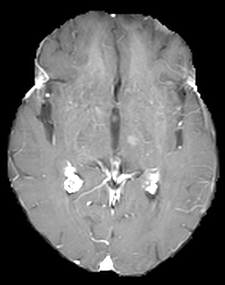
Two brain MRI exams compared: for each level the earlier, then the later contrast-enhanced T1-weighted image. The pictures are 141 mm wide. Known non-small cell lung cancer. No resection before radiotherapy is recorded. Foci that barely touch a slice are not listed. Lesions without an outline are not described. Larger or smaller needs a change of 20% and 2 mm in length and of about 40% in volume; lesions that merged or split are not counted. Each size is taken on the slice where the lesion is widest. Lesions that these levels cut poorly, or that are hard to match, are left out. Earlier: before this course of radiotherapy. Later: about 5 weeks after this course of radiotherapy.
Level 1, earlier: lesion in the left deep gray matter, 10 mm, faint.
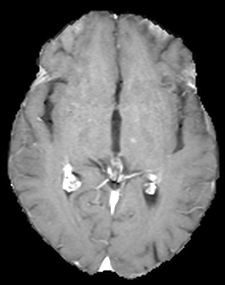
Level 1, later: the lesion in the left deep gray matter decreased from 10 to 5 mm.
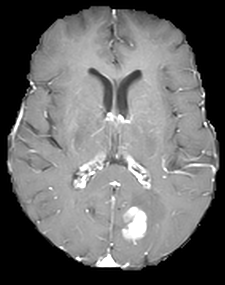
Level 2, earlier: lesion in the left parieto-occipital region, 26 mm.
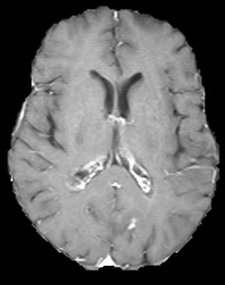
Level 2, later: the lesion in the left parieto-occipital region decreased from 26 to 10 mm (volume 5.2 to 0.37 mL).
- Among the lesions described: two smaller.